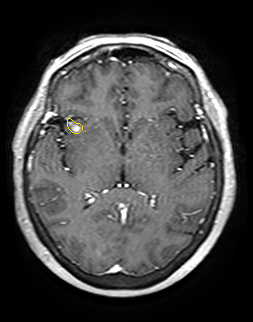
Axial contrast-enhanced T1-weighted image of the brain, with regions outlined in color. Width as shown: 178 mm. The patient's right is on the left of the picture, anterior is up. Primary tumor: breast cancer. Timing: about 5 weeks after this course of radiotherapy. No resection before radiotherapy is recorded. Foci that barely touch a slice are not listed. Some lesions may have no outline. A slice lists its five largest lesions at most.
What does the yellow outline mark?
In the right fronto-insular region there is an enhancing metastasis, 12 × 8 mm.